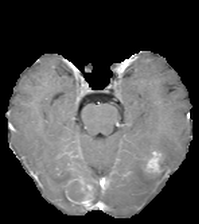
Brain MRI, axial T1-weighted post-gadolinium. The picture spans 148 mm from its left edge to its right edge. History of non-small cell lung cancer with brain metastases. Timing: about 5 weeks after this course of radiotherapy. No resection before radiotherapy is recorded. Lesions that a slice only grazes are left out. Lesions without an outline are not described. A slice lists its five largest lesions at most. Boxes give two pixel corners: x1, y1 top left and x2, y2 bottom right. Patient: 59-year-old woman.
Findings: Two lesions are outlined on this slice. Near the tentorium on the right there is a poorly enhancing lesion, 23 × 20 mm. In the picture: box x1=64 y1=179 x2=94 y2=205. In the left cerebral hemisphere there is an enhancing mass, 21 × 16 mm. Location in the picture: box x1=145 y1=151 x2=166 y2=177.
Impression: Multiple brain metastases.